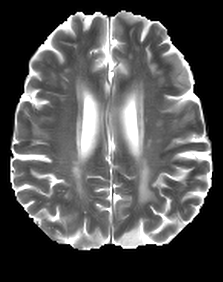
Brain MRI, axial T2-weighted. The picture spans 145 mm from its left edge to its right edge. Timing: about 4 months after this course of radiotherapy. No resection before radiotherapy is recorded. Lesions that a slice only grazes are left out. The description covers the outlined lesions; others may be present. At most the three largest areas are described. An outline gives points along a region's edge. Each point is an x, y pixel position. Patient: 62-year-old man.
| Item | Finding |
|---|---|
| Edema 1 | 20 × 17 mm; outline 144,179 150,182 152,190 160,196 161,201 156,206 149,204 143,209 138,207 136,203 136,193 139,188 140,182 |